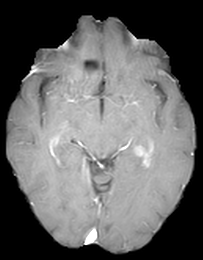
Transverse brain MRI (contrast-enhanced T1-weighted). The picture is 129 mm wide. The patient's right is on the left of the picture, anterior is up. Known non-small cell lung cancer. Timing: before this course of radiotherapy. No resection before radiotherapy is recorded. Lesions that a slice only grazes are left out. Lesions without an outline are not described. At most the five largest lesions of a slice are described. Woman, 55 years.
- There is an enhancing nodule in the left temporal lobe, measuring 9 × 8 mm.